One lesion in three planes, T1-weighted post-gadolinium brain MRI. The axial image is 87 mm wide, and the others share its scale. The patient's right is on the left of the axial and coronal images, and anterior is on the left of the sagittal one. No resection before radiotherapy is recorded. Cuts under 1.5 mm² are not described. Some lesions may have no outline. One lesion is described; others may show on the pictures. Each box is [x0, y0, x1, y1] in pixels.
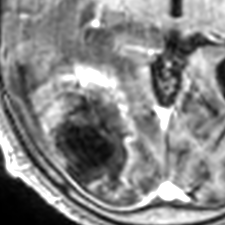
Axial: 56 × 37 mm, box [32, 61, 138, 200].
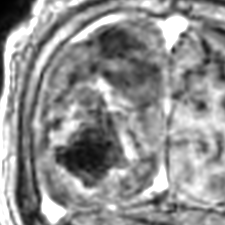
Coronal: 48 × 36 mm, box [44, 74, 140, 197].
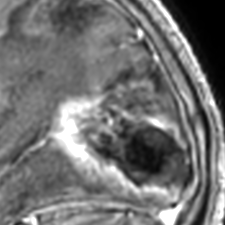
Sagittal: 60 × 46 mm, box [51, 76, 195, 203].
The images show a ring-enhancing lesion in the right cerebral hemisphere. Overall size: 56 × 37 mm axially, 50 mm craniocaudally; volume 43 mL. The non-enhancing core makes up 39% of its volume.